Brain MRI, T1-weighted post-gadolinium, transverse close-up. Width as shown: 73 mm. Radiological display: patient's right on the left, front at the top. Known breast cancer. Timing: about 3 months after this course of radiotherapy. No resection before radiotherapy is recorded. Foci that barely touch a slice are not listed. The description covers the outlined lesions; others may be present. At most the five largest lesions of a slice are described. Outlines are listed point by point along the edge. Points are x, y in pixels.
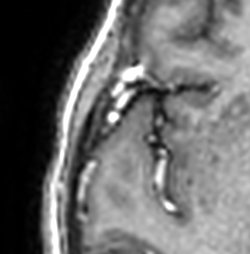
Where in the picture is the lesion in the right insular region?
Outline (190, 108) (204, 113) (204, 118) (198, 124) (192, 123) (190, 119).
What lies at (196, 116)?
An enhancing nodule, 5 × 4 mm, lies in the right insular region.